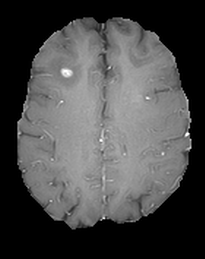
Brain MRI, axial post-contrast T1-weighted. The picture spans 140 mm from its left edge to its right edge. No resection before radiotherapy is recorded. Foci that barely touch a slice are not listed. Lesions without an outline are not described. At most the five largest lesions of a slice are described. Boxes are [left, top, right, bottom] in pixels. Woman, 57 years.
- There is an enhancing nodule in the right frontal lobe, measuring 10 × 8 mm. In the picture: box [60, 67, 73, 77].